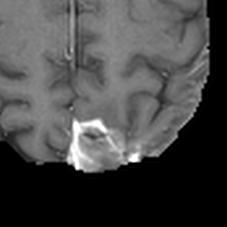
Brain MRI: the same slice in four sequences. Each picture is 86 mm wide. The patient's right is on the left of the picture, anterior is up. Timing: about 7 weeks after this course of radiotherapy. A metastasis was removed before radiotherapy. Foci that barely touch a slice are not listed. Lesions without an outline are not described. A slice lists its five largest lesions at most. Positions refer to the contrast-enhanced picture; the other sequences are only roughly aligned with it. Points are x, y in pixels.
T1-weighted post-gadolinium image.
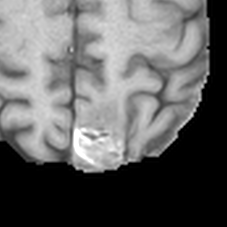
Unenhanced T1-weighted image.
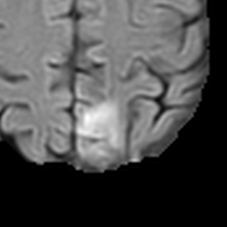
T2 FLAIR image.
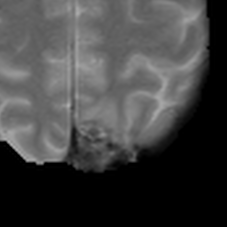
T2-weighted image.
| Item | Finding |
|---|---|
| Lesion 1 | enhancing tissue at the operated site in the left parieto-occipital region, 28 × 24 mm, non-enhancing center, edema 14 × 8 mm beside it; (95, 146) |